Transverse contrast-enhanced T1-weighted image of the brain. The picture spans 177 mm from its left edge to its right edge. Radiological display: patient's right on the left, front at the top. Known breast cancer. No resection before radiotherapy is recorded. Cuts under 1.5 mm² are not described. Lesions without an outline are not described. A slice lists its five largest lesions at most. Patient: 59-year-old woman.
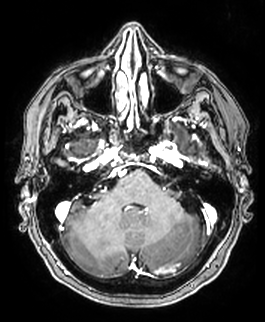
Findings: In the left cerebellar hemisphere there is a metastasis, 20 × 10 mm.
Impression: Enhancing lesion in the left cerebellar hemisphere.